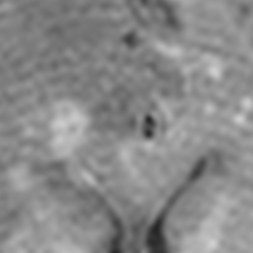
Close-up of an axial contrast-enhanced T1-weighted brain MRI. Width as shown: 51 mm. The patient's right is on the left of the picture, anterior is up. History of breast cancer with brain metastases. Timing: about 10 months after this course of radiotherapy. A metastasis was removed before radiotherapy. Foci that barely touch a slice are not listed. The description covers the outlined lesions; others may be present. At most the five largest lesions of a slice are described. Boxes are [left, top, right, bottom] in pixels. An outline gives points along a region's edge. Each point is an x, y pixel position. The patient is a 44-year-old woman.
A lesion, 6 × 6 mm, lies in the right subinsular region. It is faint on this slice. In the picture: outline 15,161 27,162 37,172 36,181 25,191 16,191 8,184 8,168. An enhancing mass, 17 × 12 mm, lies in the right cerebral hemisphere. Location in the picture: outline 59,96 82,103 97,124 97,144 79,177 52,158 37,127 43,104. There is an enhancing metastasis in the left frontal lobe, measuring 3 mm. Location in the picture: box [206, 64, 220, 80].